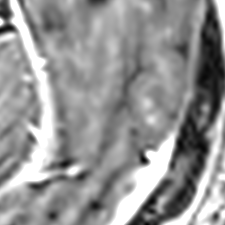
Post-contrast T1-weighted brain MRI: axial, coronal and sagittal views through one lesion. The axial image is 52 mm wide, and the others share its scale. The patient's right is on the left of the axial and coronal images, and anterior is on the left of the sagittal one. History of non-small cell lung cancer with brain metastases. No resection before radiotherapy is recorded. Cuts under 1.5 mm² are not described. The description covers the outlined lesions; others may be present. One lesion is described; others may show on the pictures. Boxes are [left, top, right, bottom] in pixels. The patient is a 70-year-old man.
Axial: 7 × 5 mm, box [140, 98, 162, 128].
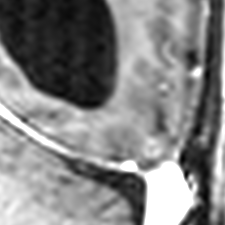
Coronal: 6 × 5 mm, box [141, 136, 165, 158].
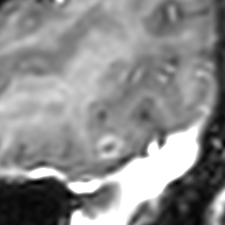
Sagittal: 7 × 6 mm, box [99, 136, 128, 158].
{"lesion": "enhancing lesion in the left temporal lobe", "size": "7 × 5 mm axial, 5 mm high, 0.09 mL"}